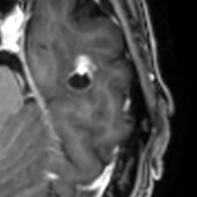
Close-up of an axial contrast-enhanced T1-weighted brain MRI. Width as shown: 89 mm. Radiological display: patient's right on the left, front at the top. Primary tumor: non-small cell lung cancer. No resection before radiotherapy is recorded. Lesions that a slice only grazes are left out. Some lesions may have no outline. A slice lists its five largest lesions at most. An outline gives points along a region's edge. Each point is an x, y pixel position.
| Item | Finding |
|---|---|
| Lesion 1 | enhancing lesion in the left temporal lobe, 18 × 13 mm, rim-enhancing; outline 81,54 88,55 96,66 92,89 85,94 69,90 65,82 74,68 74,60 |